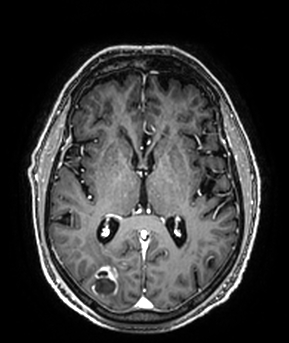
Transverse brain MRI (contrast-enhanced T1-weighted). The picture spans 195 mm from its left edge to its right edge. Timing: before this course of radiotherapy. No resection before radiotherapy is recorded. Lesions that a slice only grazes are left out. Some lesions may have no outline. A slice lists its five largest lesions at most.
There is a ring-enhancing lesion in the right parieto-occipital region, measuring 22 × 20 mm. It enhances as a rim around a necrotic center.